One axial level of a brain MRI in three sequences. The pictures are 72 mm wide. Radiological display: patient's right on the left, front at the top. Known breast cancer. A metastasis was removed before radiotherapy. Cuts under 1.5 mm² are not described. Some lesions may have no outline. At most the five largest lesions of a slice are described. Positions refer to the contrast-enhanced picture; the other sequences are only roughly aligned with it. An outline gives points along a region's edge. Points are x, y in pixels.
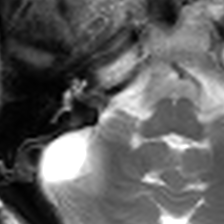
T2-weighted image.
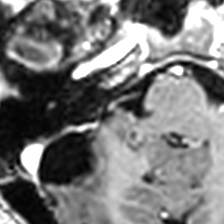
T1-weighted post-gadolinium image.
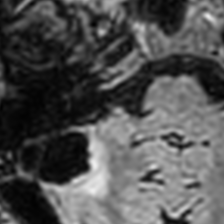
FLAIR image.
Over the right cerebellar hemisphere there is outlined tissue at the site of surgery, 13 mm long and up to 3 mm thick. Its enhancement is faint at this level. Surrounding edema measures 20 × 14 mm on this slice. In the picture: outline 94,145 99,146 101,149 101,153 105,160 105,167 100,177 93,184 85,185 84,182 98,167 98,153 94,149.